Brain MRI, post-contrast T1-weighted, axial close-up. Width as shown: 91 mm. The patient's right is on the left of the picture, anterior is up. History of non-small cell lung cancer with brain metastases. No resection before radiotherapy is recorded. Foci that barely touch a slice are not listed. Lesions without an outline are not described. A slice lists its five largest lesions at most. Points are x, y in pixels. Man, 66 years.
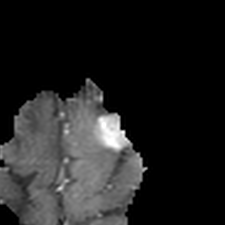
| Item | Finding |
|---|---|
| Lesion 1 | enhancing metastasis in the left frontal lobe, 18 × 13 mm; (107, 128) |